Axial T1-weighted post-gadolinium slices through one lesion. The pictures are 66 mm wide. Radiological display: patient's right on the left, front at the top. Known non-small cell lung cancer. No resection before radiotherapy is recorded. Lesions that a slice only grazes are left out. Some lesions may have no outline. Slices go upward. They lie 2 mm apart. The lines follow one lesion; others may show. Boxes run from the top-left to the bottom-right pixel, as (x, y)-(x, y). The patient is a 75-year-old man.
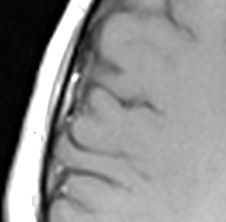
Slice 1: the lesion has no outline here.
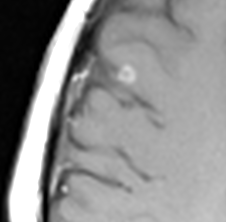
Slice 2: 7 × 7 mm, faint, box (118, 63)-(139, 84).
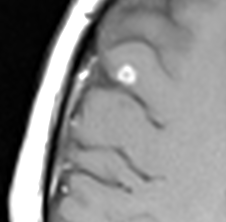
Slice 3: 8 × 7 mm, box (115, 63)-(139, 88).
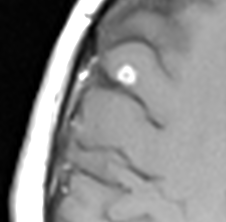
Slice 4: 7 × 7 mm, box (114, 63)-(139, 88).
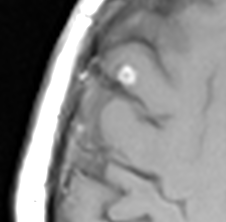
Slice 5: 8 × 8 mm, box (115, 63)-(142, 88).
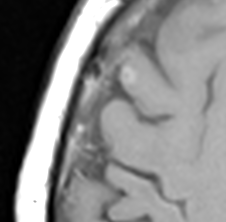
Slice 6: 7 × 6 mm, faint, box (118, 63)-(139, 84).
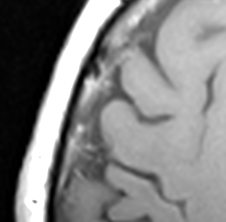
Slice 7: the lesion has no outline here.
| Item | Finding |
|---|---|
| Lesion | metastasis in the right frontal lobe |
| Size | 8 × 8 mm axial, 11 mm high, 0.35 mL |